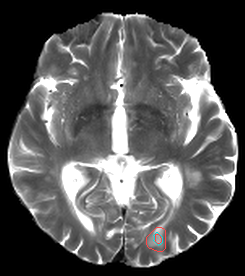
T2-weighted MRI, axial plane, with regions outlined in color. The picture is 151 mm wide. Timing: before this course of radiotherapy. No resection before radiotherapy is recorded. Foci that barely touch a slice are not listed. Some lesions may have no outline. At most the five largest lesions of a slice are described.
Cyan: tumor; red: edema.
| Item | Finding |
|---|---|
| Lesion 1 | metastasis in the left parieto-occipital region, 8 × 5 mm, edema 15 × 13 mm |